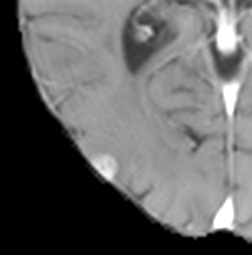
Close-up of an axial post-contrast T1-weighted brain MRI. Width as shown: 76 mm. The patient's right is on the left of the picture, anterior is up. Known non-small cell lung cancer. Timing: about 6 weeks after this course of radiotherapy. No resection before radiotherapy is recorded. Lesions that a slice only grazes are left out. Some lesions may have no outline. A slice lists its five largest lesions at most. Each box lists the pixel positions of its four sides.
There is an enhancing metastasis at the surface of the right parieto-occipital region, measuring 10 × 7 mm. Position: box left=91, top=154, right=118, bottom=181.